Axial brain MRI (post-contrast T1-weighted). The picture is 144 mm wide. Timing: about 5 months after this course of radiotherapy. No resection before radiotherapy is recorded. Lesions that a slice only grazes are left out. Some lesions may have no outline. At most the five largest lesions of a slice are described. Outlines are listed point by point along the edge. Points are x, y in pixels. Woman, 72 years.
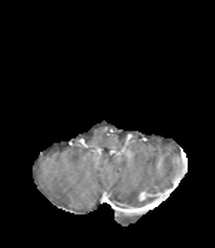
In the left cerebellar hemisphere there is a metastasis, 9 × 7 mm. Position: outline 144,190 148,196 142,203 139,203 137,201 137,195.